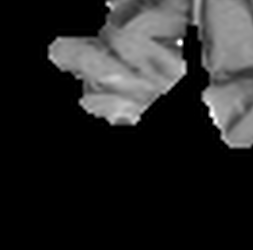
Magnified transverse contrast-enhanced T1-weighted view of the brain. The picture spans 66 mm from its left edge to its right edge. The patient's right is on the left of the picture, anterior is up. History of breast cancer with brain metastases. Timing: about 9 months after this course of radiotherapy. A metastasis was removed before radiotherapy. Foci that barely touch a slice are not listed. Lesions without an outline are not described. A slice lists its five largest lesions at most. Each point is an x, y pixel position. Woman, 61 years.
- An enhancing metastasis, 7 × 5 mm, lies at the surface of the right frontoparietal region. Position: (120, 112).